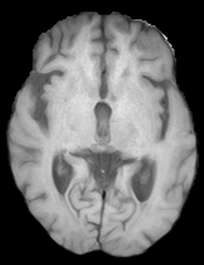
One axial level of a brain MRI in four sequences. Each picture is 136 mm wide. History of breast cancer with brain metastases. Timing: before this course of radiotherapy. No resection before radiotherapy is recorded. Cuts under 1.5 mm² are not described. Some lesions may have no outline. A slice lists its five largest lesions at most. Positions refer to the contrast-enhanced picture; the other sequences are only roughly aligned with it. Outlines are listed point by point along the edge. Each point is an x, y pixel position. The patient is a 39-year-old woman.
Pre-contrast T1-weighted image.
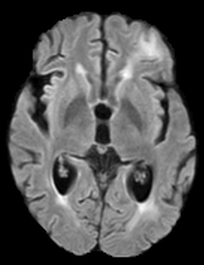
T2 FLAIR image.
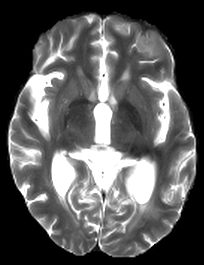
T2-weighted image.
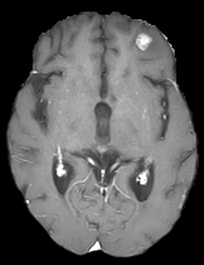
Contrast-enhanced T1-weighted image.
- In the left frontal lobe there is a metastatic lesion, 13 × 11 mm. Bright T2/FLAIR signal (edema or treatment change) of 18 × 14 mm surrounds it. Position: outline (140, 33) (149, 34) (152, 38) (149, 47) (142, 52) (136, 46) (136, 36).